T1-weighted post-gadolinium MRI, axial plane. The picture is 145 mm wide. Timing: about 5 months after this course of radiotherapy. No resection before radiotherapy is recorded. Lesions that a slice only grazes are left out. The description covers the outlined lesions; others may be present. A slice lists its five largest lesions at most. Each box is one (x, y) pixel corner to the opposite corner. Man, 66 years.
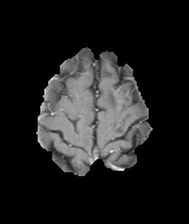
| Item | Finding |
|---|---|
| Lesion 1 | poorly enhancing lesion in the left frontal lobe, 16 × 9 mm; box (116, 90) to (131, 106) |